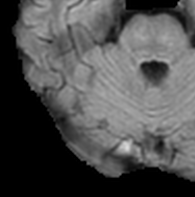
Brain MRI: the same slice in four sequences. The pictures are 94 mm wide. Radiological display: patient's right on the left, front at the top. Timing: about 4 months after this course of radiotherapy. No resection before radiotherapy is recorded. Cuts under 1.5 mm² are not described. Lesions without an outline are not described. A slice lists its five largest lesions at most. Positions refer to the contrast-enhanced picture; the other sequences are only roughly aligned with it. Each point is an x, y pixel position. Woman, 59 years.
T2 FLAIR image.
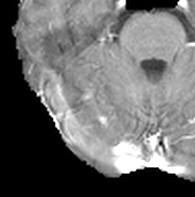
Contrast-enhanced T1-weighted image.
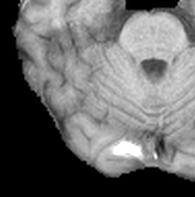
Unenhanced T1-weighted image.
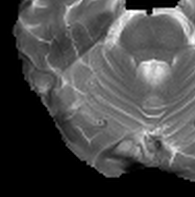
T2-weighted image.
{"lesion 1": "enhancing nodule near the tentorium on the right, 6 × 5 mm, no edema outlined; (102, 119)"}